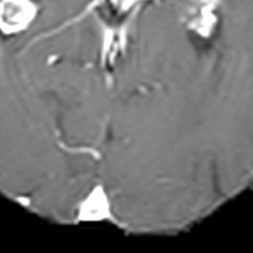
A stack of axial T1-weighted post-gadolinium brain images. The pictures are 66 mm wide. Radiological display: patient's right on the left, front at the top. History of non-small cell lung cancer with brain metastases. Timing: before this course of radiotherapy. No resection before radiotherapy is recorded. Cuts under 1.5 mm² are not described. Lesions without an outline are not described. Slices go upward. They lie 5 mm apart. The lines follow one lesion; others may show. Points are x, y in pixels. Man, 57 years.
Slice 1: the lesion has no outline here.
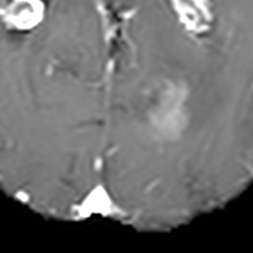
Slice 2: 19 × 16 mm, faint, (167, 117).
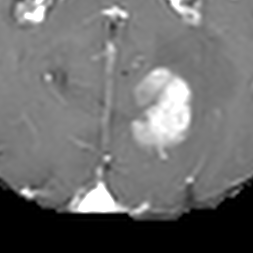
Slice 3: 24 × 17 mm, (166, 119).
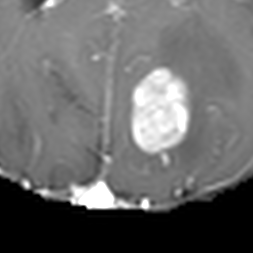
Slice 4: 26 × 17 mm, (158, 112).
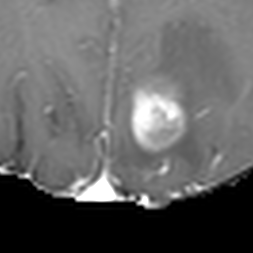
Slice 5: 20 × 16 mm, (158, 114).
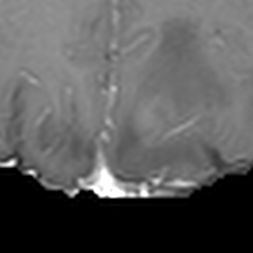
Slice 6: 14 × 12 mm, faint, (157, 123).
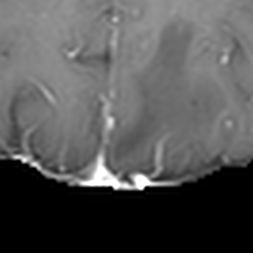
Slice 7: the lesion has no outline here.
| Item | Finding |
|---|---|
| Lesion | enhancing lesion in the left parieto-occipital region |
| Size | 26 × 17 mm axial, 24 mm high, 5.2 mL |